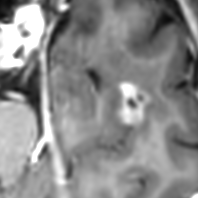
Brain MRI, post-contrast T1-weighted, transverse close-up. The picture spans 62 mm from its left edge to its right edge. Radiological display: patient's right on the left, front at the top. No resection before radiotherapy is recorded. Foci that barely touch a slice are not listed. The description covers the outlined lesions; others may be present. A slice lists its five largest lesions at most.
Findings: A metastatic lesion, 15 × 13 mm, lies in the left temporal lobe. It has a non-enhancing center.
Impression: Metastasis in the left temporal lobe.